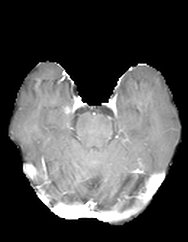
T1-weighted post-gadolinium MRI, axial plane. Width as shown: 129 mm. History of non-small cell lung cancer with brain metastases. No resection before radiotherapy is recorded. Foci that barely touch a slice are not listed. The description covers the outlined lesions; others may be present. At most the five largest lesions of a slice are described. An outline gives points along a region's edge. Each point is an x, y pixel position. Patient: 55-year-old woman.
- There is a metastasis in the right temporal lobe, measuring 6 × 4 mm. Location in the picture: outline 68,106 70,108 70,112 66,115 64,113 64,108.